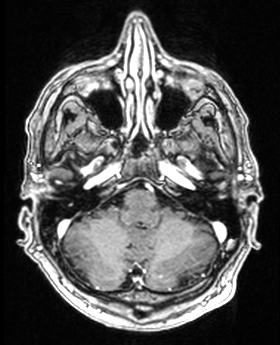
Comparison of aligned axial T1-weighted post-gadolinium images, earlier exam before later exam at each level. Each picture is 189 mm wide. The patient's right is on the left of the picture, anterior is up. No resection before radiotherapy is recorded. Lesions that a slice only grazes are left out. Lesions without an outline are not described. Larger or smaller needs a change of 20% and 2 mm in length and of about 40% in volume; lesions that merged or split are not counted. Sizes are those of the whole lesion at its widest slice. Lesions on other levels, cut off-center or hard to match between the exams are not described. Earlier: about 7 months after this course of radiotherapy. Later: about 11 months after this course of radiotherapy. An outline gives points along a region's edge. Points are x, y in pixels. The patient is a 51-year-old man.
Level 1, earlier: no lesion outlined.
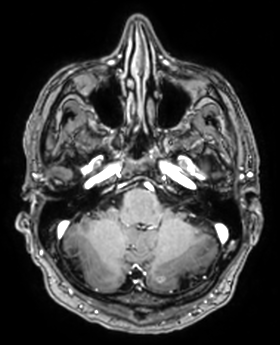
Level 1, later: the lesion in the left cerebellar hemisphere is new, measuring 8 mm, outline 159,276 165,276 167,278 163,285 159,285 155,282 156,278.
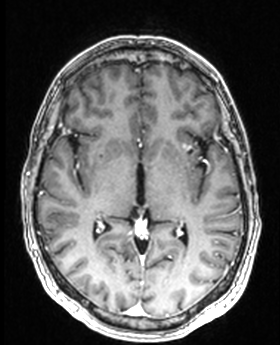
Level 2, earlier: lesion in the left cerebral hemisphere, 12 mm, outline 182,144 187,146 192,145 198,150 198,153 191,156 182,148.
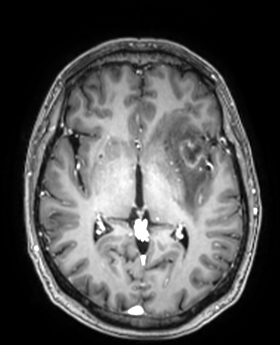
Level 2, later: the lesion in the left cerebral hemisphere is larger: 23 mm, previously 12 mm, outline 184,139 202,140 208,149 207,158 195,170 187,168 180,156 179,144.
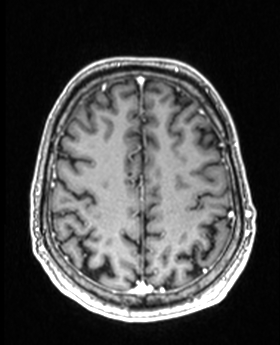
Level 3, earlier: no lesion outlined.
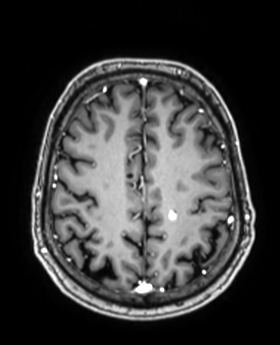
Level 3, later: the lesion in the left frontoparietal region is new, measuring 10 mm, outline 170,209 178,214 176,224 167,221.
- Among the lesions described: one larger and two new.